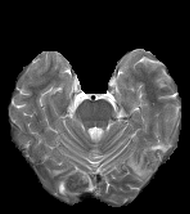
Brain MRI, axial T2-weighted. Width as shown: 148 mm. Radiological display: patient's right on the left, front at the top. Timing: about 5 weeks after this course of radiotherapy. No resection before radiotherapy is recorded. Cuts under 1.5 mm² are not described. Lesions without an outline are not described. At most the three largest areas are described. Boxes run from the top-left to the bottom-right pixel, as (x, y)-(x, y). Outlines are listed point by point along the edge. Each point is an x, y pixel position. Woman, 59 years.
- Edema of 38 × 25 mm surrounds a 10 × 6 mm lesion in the left cerebral hemisphere. Extent of the bright signal: box (121, 143)-(167, 178).
- Bright signal of 28 × 22 mm, edema or treatment change, lies around a 20 × 17 mm lesion near the tentorium on the right. Extent of the bright signal: outline (76, 168) (79, 168) (89, 174) (90, 178) (93, 181) (93, 190) (89, 193) (82, 194) (76, 198) (72, 198) (69, 201) (66, 201) (59, 195) (59, 183) (60, 182) (62, 182) (62, 187) (63, 188) (63, 190) (68, 195) (72, 197) (76, 193) (76, 192) (82, 192) (84, 191) (86, 188) (86, 185) (87, 184) (86, 180) (81, 175) (79, 175) (78, 174) (72, 174) (72, 171).
- Bright signal of 11 × 7 mm, edema or treatment change, lies around a 4 mm lesion near the tentorium on the right. Extent of the bright signal: box (49, 170)-(63, 178).